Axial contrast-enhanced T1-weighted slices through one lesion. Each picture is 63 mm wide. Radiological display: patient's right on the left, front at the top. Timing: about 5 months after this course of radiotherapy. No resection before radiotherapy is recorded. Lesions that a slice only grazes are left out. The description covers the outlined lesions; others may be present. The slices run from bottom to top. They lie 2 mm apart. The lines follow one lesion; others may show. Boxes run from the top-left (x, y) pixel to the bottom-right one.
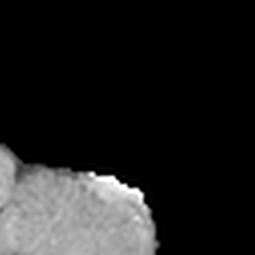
Slice 1: the lesion has no outline here.
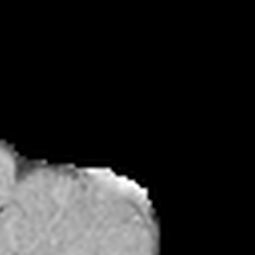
Slice 2: 7 × 6 mm, faint, box (51, 180) to (75, 204).
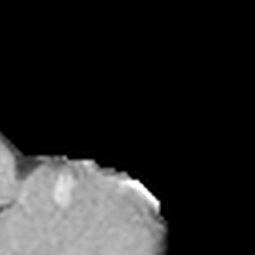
Slice 3: 8 × 6 mm, box (55, 176) to (75, 207).
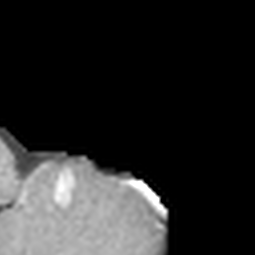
Slice 4: 10 × 5 mm, box (55, 168) to (75, 208).
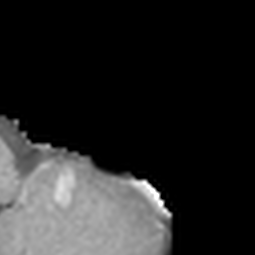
Slice 5: 10 × 6 mm, box (55, 168) to (75, 208).
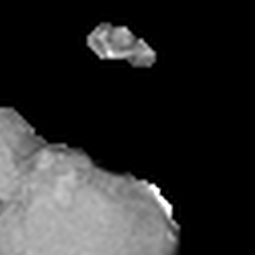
Slice 6: 8 × 5 mm, faint, box (55, 172) to (75, 204).
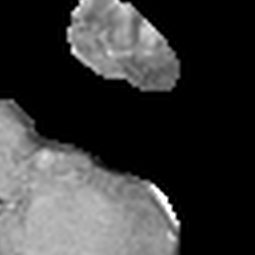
Slice 7: the lesion has no outline here.
There is a metastatic lesion in the left cerebellar hemisphere. Overall size: 10 × 6 mm axially, 10 mm craniocaudally; volume 0.33 mL.